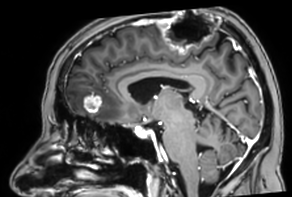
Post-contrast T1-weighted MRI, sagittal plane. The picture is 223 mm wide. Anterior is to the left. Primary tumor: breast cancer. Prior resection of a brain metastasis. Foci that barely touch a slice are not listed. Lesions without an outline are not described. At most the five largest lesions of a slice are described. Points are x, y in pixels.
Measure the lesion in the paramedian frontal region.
About 16 × 15 mm.
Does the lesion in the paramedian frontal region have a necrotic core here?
Yes, a necrotic core is outlined in it.
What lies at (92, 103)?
A metastasis in the paramedian frontal region measures 16 × 15 mm. A necrotic, non-enhancing core lies within it.